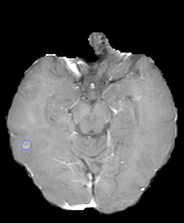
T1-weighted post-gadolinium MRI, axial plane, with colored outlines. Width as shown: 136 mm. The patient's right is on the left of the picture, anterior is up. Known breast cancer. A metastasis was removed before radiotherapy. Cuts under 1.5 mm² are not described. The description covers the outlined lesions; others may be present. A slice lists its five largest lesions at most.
Blue: tumor.
- In the right temporal lobe there is a poorly enhancing lesion, 8 × 7 mm.